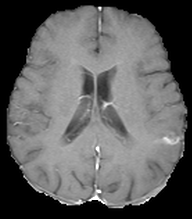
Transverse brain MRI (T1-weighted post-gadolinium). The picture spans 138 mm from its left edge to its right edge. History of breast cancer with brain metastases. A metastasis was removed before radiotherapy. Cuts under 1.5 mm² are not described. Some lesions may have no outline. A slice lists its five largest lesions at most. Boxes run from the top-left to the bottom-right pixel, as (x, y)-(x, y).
Findings: In the left temporoparietal region there is enhancing tissue at the site of surgery, 12 × 10 mm. Position: box (164, 132)-(180, 144).
Impression: Enhancing tissue at the site of surgery in the left temporoparietal region.